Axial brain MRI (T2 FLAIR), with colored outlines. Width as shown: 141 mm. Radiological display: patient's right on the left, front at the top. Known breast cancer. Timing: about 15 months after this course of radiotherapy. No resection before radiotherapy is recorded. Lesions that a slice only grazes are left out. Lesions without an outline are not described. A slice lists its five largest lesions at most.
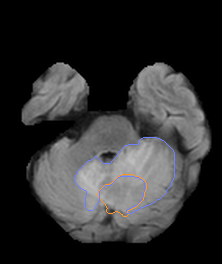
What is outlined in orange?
There is a metastasis on both sides of the midline, measuring 32 × 26 mm.
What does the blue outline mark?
Edema, covering 15.4 cm² of this slice.